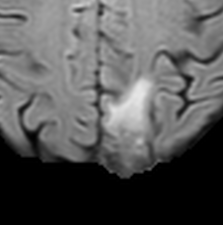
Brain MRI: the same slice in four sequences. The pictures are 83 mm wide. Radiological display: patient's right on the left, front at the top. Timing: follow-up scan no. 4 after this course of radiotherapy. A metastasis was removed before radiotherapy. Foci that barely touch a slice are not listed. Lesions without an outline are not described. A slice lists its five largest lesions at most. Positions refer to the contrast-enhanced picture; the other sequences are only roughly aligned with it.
T2 FLAIR image.
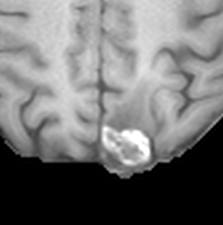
Unenhanced T1-weighted image.
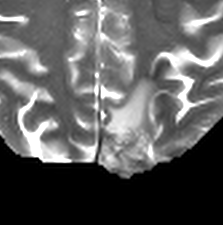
T2-weighted image.
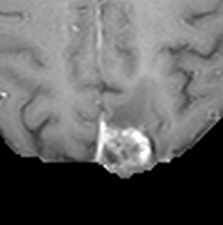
T1-weighted post-gadolinium image.
Enhancing tissue at the operated site in the left parieto-occipital region measures 26 × 20 mm. Its center does not enhance. Edema of 21 × 16 mm is outlined next to it on this slice.